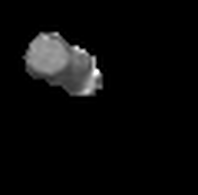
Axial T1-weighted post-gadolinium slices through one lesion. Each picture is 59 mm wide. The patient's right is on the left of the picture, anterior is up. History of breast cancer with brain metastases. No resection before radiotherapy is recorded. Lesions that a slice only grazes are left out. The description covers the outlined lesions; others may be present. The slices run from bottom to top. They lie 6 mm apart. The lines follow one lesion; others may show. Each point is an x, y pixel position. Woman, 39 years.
Slice 1: the lesion has no outline here.
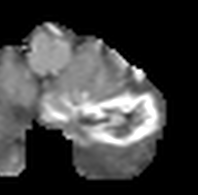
Slice 2: 35 × 18 mm, with a necrotic core, (127, 118).
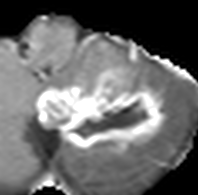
Slice 3: 39 × 26 mm, with a necrotic core, (108, 110).
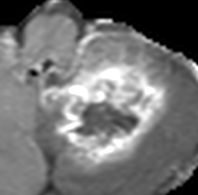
Slice 4: 39 × 37 mm, with a necrotic core, (111, 102).
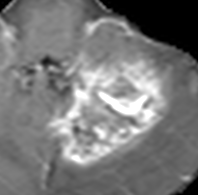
Slice 5: 40 × 32 mm, (113, 105).
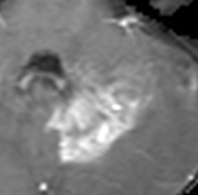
Slice 6: 36 × 26 mm, (100, 113).
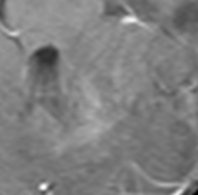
Slice 7: 19 × 11 mm, faint, (94, 124).
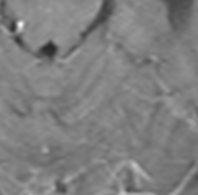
Slice 8: the lesion has no outline here.
- The images show an enhancing mass in the left cerebellar hemisphere.
- Overall size: 40 × 32 mm axially, 38 mm craniocaudally; volume 21 mL.
- The non-enhancing core makes up 8% of its volume.